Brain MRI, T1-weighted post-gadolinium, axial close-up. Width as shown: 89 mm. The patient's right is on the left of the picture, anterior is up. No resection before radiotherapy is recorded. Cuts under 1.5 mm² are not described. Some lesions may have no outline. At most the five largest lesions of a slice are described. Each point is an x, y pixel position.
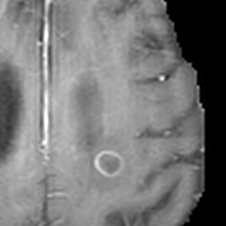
A poorly enhancing lesion, 13 × 12 mm, lies in the left frontoparietal region. In the picture: (109, 163).